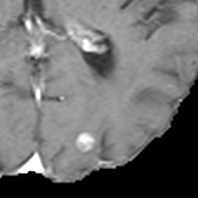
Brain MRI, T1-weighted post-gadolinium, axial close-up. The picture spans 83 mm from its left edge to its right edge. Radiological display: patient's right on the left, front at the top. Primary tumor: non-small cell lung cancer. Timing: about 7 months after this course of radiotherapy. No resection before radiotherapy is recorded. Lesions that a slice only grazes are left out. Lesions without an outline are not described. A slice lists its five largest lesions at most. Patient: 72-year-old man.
Findings: In the left parieto-occipital region there is an enhancing nodule, 10 × 9 mm.
Impression: Enhancing nodule in the left parieto-occipital region.